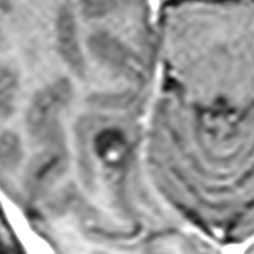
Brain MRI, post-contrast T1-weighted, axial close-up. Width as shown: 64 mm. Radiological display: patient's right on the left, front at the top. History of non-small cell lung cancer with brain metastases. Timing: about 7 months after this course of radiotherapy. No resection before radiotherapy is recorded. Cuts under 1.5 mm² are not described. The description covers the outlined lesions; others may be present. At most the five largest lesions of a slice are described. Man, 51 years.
Near the tentorium on the right there is a metastasis, 4 mm.